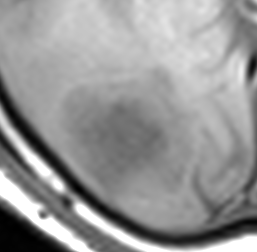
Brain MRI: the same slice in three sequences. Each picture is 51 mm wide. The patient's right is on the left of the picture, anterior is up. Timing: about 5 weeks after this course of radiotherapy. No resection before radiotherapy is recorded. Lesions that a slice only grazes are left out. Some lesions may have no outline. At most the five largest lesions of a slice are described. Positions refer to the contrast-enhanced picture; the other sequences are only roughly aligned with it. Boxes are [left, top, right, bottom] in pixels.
Unenhanced T1-weighted image.
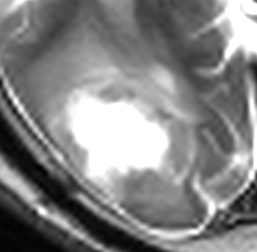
T2-weighted image.
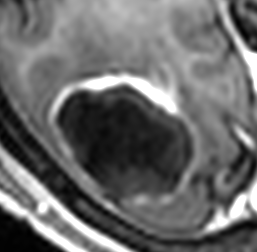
Post-contrast T1-weighted image.
{"lesion 1": "ring-enhancing lesion in the right parieto-occipital region, 32 × 27 mm, rim-enhancing, edema 37 × 28 mm; box [48, 73, 195, 205]"}